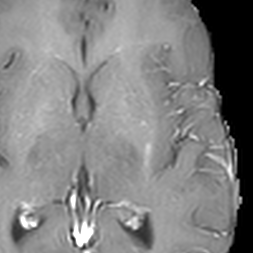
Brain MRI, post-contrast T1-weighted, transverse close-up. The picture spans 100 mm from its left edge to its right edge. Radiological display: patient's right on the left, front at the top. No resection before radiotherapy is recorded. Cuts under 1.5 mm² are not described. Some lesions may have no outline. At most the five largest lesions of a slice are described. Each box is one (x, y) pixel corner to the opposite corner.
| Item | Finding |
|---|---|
| Lesion 1 | metastasis in the left deep gray matter, 7 × 5 mm; box (143, 141) to (154, 159) |